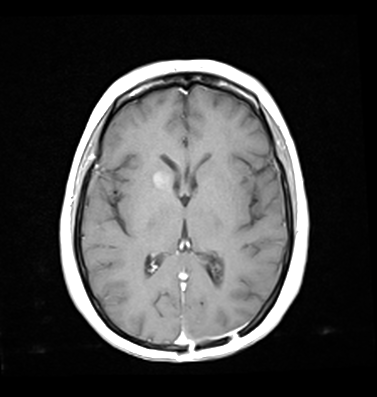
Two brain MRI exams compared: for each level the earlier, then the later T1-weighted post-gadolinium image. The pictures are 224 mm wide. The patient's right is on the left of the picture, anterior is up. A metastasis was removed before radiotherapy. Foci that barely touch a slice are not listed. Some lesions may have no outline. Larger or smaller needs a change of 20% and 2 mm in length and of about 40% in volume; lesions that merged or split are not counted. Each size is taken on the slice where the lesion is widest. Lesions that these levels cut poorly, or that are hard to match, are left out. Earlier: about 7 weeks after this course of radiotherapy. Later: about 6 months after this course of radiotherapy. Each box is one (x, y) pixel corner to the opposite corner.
Level 1, earlier: lesion in the right cerebral hemisphere, 14 mm, faint, box (151, 171) to (171, 191).
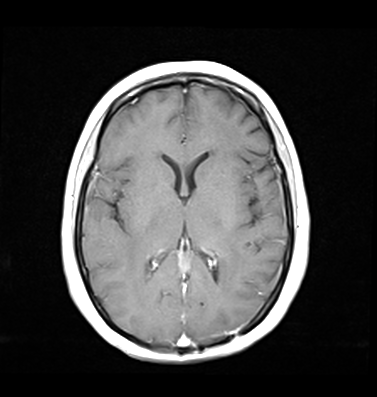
Level 1, later: the lesion in the right cerebral hemisphere is not outlined any more (14 mm before).
{"outlined metastases": "1 earlier, 0 later", "their volume": "1.4 to 0 mL", "changes": "one no longer outlined"}